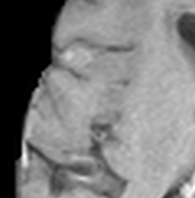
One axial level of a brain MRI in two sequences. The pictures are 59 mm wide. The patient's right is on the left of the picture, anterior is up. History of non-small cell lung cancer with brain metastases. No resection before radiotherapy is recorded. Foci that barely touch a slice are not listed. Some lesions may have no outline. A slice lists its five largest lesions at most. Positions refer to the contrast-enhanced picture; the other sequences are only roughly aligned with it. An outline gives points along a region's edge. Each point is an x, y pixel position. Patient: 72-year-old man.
T1-weighted post-gadolinium image.
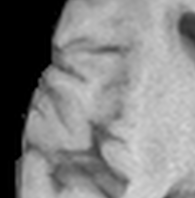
Unenhanced T1-weighted image.
Findings: A poorly enhancing lesion, 10 × 7 mm, lies in the right frontal lobe. Position: outline 66,48 83,48 93,54 94,61 86,68 69,68 61,59.
Impression: Poorly enhancing lesion in the right frontal lobe.